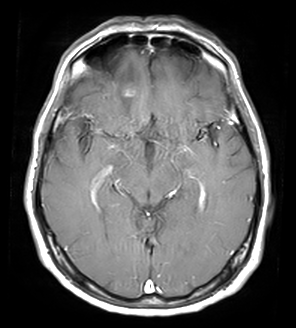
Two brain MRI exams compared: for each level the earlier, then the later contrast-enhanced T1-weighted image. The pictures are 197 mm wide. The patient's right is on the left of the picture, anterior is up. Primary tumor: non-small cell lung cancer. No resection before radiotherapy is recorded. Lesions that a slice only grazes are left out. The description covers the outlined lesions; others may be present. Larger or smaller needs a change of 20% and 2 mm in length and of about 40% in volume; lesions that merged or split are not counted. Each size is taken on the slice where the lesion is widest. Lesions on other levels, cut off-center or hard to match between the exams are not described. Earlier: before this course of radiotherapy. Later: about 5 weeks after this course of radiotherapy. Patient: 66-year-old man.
Level 1, earlier: lesion in the right frontal lobe, 15 mm.
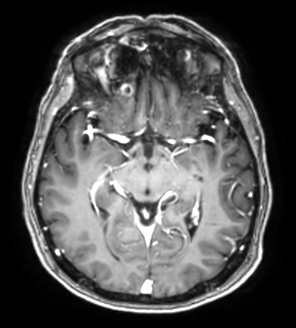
Level 1, later: the lesion in the right frontal lobe is smaller: 11 mm, previously 15 mm (volume 1.0 to 0.40 mL).
Outlined metastases on the whole exam: one earlier, one now. Their volume is 0.40 mL, previously 1.0 mL. Among the lesions described: one smaller.